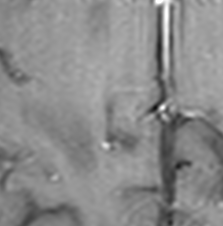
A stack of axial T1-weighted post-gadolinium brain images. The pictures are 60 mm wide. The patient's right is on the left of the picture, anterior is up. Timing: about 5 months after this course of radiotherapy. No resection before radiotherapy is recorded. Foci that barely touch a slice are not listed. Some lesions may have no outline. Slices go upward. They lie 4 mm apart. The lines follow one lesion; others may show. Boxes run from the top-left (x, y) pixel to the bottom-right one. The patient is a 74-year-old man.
Slice 1: the lesion has no outline here.
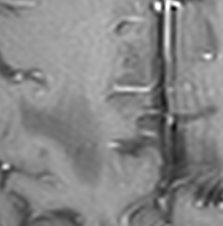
Slice 2: 2 mm, faint, box (85, 129) to (94, 138).
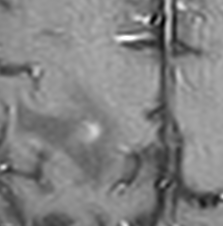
Slice 3: 12 × 8 mm, faint, box (65, 117) to (106, 147).
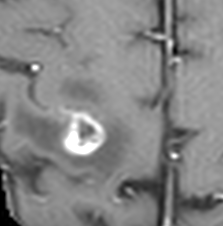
Slice 4: 14 × 12 mm, with a necrotic core, box (62, 109) to (106, 154).
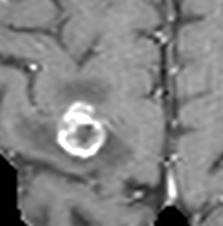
Slice 5: 17 × 15 mm, with a necrotic core, box (54, 95) to (106, 158).
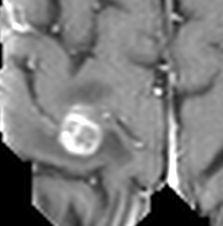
Slice 6: 16 × 12 mm, box (58, 98) to (103, 154).
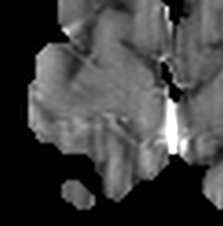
Slice 7: 4 mm, faint, box (73, 117) to (84, 130).
There is a metastatic lesion in the right frontoparietal region. Overall size: 17 × 15 mm axially, 21 mm craniocaudally; volume 2.2 mL. The non-enhancing core makes up 10% of its volume.